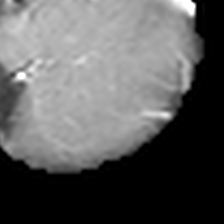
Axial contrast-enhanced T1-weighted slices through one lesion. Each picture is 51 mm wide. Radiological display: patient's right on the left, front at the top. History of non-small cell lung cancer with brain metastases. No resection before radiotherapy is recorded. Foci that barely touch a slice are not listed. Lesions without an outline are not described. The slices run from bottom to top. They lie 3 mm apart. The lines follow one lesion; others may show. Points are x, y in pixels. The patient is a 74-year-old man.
Slice 1: the lesion has no outline here.
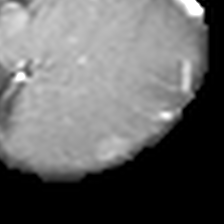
Slice 2: 4 mm, faint, (111, 145).
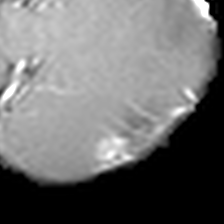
Slice 3: 9 × 7 mm, (109, 150).
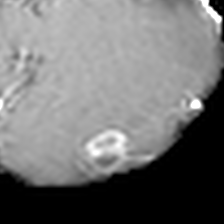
Slice 4: 12 × 10 mm, (106, 151).
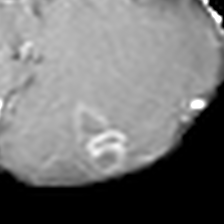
Slice 5: 18 × 10 mm, faint, (105, 146).
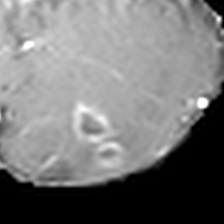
Slice 6: 17 × 9 mm, faint, (93, 125).
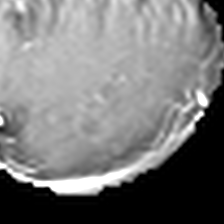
Slice 7: 7 × 5 mm, faint, (88, 126).
- There is a metastatic lesion in the left cerebellar hemisphere.
- Overall size: 18 × 10 mm axially, 16 mm craniocaudally; volume 1.1 mL.
- The non-enhancing core makes up 9% of its volume.